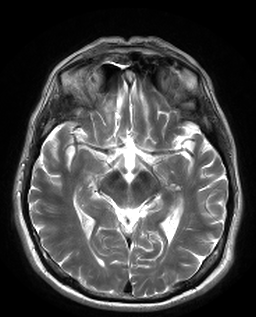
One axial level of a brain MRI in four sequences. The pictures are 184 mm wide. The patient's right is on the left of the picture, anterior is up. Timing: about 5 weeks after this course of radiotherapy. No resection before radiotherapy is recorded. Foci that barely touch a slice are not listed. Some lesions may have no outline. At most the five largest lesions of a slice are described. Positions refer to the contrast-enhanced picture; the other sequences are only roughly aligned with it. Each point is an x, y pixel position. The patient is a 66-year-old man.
T2-weighted image.
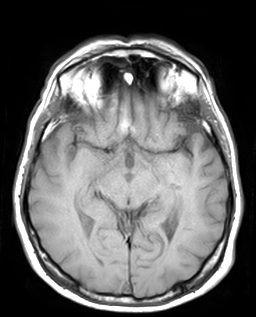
Unenhanced T1-weighted image.
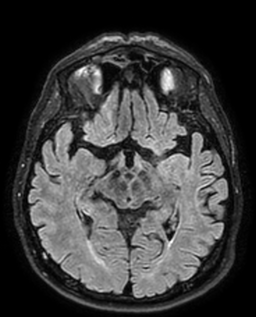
FLAIR image.
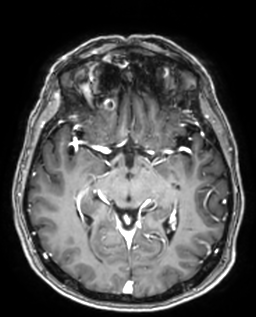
Post-contrast T1-weighted image.
{"lesion 1": "enhancing nodule in the right frontal lobe, 11 × 10 mm, necrotic center, edema 10 × 8 mm beside it; (109, 104)"}